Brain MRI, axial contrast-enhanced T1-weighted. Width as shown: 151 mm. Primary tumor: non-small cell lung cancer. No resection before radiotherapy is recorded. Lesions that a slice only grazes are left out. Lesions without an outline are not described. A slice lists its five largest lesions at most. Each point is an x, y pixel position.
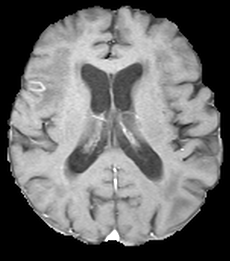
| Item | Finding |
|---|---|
| Lesion 1 | lesion in the right frontal lobe, 13 × 10 mm; (36, 86) |